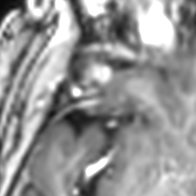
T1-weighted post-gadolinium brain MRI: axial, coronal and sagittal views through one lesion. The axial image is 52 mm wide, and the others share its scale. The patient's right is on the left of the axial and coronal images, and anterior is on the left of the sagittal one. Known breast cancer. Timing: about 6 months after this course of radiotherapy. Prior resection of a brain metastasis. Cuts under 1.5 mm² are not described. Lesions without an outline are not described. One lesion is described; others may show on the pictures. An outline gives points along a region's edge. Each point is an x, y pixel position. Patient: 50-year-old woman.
Axial: 9 × 7 mm, outline 89,61 104,61 111,67 113,79 107,86 82,84 80,70.
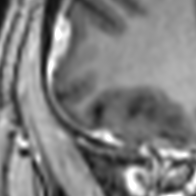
Coronal: 10 × 4 mm, outline 88,130 109,130 121,141 121,145 111,146 91,138 84,134.
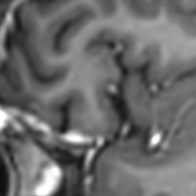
Sagittal: 7 × 4 mm, outline 70,130 81,131 89,135 91,141 83,146 68,142 64,134.
The images show an enhancing nodule at the surface of the right frontal region. Overall size: 9 × 7 mm axially, 4 mm craniocaudally; volume 0.14 mL.